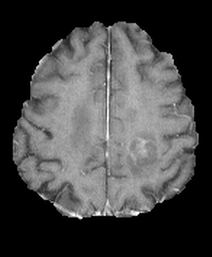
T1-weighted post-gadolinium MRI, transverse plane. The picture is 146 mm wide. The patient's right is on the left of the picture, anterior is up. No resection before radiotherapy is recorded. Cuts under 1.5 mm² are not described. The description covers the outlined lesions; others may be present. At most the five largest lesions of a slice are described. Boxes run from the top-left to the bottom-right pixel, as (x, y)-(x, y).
Findings: A lesion in the left frontoparietal region measures 25 × 21 mm. Location in the picture: box (126, 137)-(160, 170).
Impression: Metastatic lesion in the left frontoparietal region.